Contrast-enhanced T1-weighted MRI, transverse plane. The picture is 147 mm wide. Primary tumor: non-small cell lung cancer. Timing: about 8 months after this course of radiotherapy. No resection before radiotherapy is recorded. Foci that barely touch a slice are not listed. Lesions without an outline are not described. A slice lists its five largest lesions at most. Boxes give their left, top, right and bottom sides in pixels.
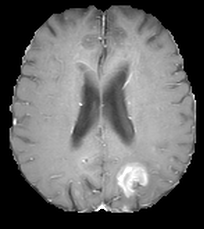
In the right parieto-occipital region there is a poorly enhancing lesion, 3 mm. Position: box left=75, top=191, right=79, bottom=195. A poorly enhancing lesion, 3 mm, lies in the right parietal lobe. Position: box left=82, top=157, right=85, bottom=161.